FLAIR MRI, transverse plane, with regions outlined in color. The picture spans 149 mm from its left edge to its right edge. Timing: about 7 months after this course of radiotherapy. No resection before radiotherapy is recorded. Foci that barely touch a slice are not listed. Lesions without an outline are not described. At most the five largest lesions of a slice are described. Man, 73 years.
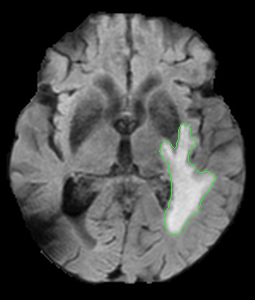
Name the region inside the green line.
Edema, covering 9.8 cm² of this slice.